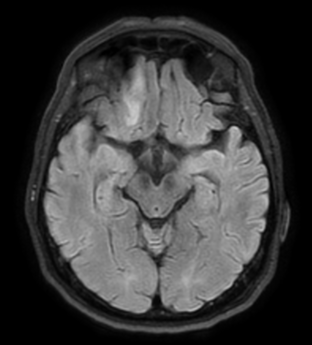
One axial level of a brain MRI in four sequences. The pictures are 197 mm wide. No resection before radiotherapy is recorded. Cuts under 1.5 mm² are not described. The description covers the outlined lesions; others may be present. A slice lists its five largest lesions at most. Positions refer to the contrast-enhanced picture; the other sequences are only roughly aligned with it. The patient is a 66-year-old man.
T2 FLAIR image.
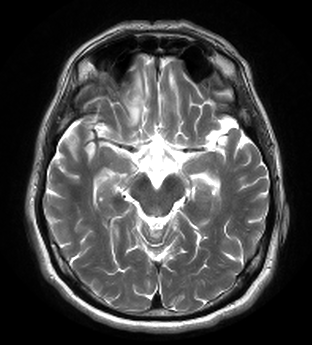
T2-weighted image.
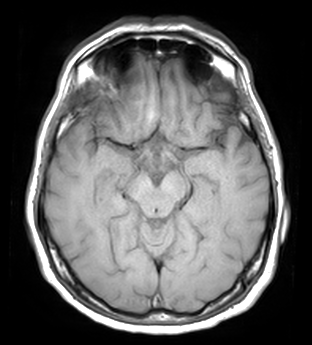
Pre-contrast T1-weighted image.
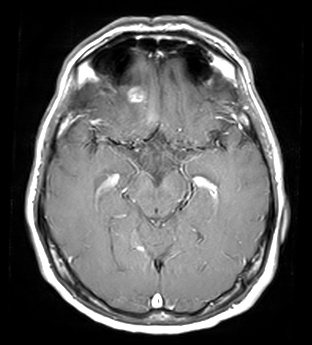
Contrast-enhanced T1-weighted image.
Findings: There is a metastasis in the right frontal lobe, measuring 15 × 11 mm. Bright T2/FLAIR signal (edema or treatment change) of 17 × 13 mm surrounds it.
Impression: Metastatic lesion in the right frontal lobe.